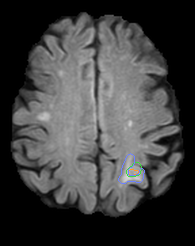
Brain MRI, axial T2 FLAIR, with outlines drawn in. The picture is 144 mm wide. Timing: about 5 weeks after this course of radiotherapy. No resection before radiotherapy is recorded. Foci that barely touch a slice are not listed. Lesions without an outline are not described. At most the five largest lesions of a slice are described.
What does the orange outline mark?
The necrotic core, 7 × 4 mm.
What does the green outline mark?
A metastasis, 12 × 9 mm, lies in the left parietal lobe.
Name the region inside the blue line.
FLAIR-bright signal (edema or treatment change), covering 1.7 cm² of this slice.